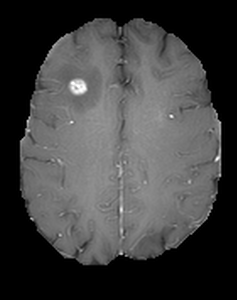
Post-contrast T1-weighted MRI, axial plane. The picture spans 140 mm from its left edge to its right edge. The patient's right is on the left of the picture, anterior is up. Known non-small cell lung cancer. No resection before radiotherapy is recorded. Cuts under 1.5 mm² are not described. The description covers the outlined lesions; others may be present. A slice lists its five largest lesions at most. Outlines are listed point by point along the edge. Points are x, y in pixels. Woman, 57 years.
A metastasis in the right frontal lobe measures 13 × 12 mm. Location in the picture: outline 78,77 88,84 88,92 82,96 73,96 67,88 67,83.